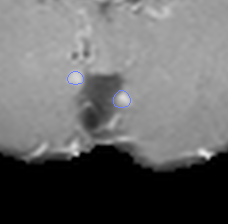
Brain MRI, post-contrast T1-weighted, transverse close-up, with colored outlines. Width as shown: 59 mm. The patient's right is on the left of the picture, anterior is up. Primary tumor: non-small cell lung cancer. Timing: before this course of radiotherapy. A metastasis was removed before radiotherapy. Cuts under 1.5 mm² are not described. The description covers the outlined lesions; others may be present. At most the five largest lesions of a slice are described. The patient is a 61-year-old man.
Blue: tumor.
Findings: In the right medial cerebellum there is an enhancing nodule, 4 mm. An enhancing metastasis in the cerebellum near the midline measures 4 mm.